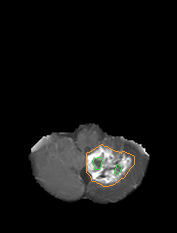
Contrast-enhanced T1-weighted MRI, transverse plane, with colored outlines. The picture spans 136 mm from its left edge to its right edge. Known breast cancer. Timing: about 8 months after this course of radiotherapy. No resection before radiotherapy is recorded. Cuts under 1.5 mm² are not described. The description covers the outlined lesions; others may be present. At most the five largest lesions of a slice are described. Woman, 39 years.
Orange: tumor; green: necrotic core.
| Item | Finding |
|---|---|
| Lesion 1 | enhancing metastasis in the left cerebellar hemisphere, 38 × 32 mm, small non-enhancing parts |